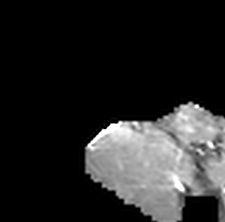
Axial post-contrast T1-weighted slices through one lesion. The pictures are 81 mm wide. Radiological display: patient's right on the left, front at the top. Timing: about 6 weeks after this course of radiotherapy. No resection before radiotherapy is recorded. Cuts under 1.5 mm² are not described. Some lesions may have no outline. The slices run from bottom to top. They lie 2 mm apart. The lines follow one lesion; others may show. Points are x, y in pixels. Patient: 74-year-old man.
Slice 1: the lesion has no outline here.
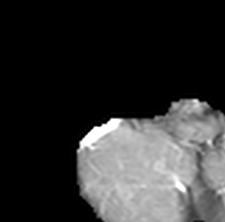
Slice 2: 5 × 5 mm, faint, (159, 164).
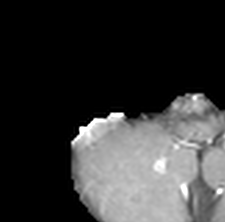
Slice 3: 7 × 6 mm, (161, 161).
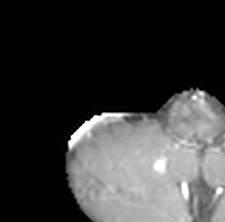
Slice 4: 8 × 6 mm, (160, 166).
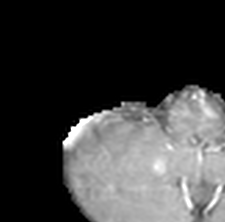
Slice 5: 9 × 6 mm, faint, (159, 165).
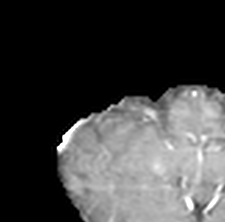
Slice 6: 6 × 5 mm, faint, (156, 166).
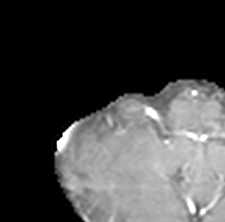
Slice 7: the lesion has no outline here.
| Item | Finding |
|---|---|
| Lesion | enhancing lesion in the right cerebellar hemisphere |
| Size | 9 × 6 mm axial, 10 mm high, 0.28 mL |